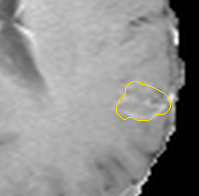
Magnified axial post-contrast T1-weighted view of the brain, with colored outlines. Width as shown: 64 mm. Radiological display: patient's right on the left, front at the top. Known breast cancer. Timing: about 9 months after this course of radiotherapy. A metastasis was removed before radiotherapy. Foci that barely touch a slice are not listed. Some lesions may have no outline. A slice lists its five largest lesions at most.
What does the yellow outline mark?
There is outlined tissue at the site of surgery in the left temporoparietal region, measuring 18 × 13 mm. Its enhancement is faint at this level.